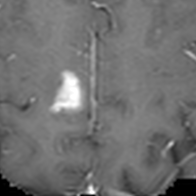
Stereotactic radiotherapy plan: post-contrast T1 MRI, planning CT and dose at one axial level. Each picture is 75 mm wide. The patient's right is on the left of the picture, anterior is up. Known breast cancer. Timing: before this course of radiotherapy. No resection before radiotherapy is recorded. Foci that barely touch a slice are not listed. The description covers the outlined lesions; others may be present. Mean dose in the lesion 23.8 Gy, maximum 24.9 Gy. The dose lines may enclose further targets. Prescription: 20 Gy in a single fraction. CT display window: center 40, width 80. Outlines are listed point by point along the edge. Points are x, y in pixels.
A metastatic lesion, 19 × 17 mm, lies in the right frontoparietal region. In the picture: outline (64, 67) (76, 71) (89, 89) (84, 112) (72, 118) (45, 110) (55, 86) (55, 74).
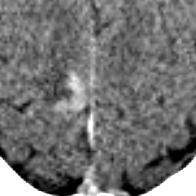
Planning CT at the same level.
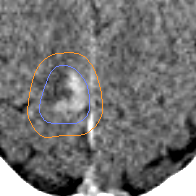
CT with isodose lines: the blue line is the prescription dose and the orange line half of it.
- On this slice all or nearly all of the lesion lies inside the prescription line.
- The prescription dose covers 100% of the lesion's volume.
- The half-dose line encloses 34 × 30 mm on this slice.